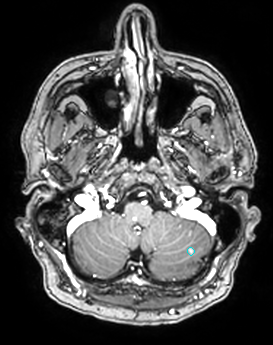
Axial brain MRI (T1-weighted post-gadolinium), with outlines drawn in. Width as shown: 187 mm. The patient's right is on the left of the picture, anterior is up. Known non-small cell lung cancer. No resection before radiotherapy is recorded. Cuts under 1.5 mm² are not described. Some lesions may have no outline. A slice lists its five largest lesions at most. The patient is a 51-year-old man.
Cyan: tumor.
{"lesion 1": "enhancing metastasis in the left cerebellar hemisphere, 5 × 4 mm"}